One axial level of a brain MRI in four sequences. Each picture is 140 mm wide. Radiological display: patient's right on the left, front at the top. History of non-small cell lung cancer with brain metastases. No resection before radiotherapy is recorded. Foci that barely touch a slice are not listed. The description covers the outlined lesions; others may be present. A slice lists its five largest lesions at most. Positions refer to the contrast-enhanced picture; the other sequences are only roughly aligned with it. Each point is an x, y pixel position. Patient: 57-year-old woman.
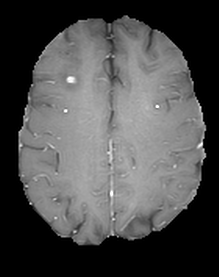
Contrast-enhanced T1-weighted image.
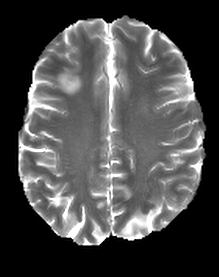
T2-weighted image.
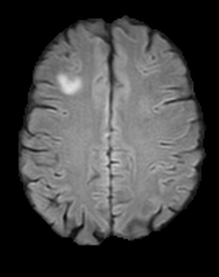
T2 FLAIR image.
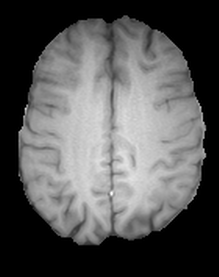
Pre-contrast T1-weighted image.
In the right frontal lobe there is a metastasis, 9 × 7 mm. Surrounding edema measures 18 × 15 mm on this slice. Location in the picture: (69, 79).